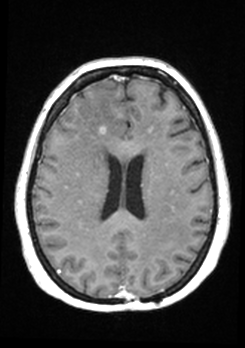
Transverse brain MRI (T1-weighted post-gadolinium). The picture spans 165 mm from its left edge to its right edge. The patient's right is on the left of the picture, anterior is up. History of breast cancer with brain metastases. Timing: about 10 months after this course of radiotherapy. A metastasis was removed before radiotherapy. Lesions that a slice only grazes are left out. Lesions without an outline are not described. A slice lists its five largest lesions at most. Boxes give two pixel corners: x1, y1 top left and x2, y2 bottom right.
There is an enhancing mass in the right cerebral hemisphere, measuring 9 × 8 mm. Position: box x1=97 y1=124 x2=108 y2=137. A faint lesion in the left frontal lobe measures 7 × 6 mm. Position: box x1=145 y1=126 x2=155 y2=135.